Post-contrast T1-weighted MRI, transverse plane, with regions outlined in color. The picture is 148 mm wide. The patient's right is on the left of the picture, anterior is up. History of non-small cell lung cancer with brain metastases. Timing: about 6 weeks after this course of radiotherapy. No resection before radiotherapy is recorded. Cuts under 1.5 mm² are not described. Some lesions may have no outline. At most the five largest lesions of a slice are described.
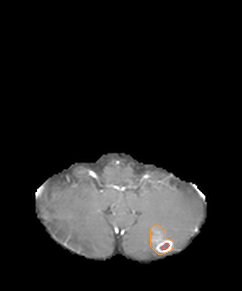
Orange: tumor; red: necrotic core.
{"lesion 1": "enhancing lesion in the left cerebellar hemisphere, 18 × 13 mm, small non-enhancing parts"}